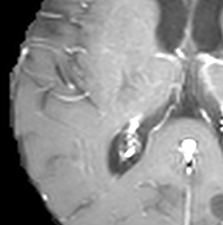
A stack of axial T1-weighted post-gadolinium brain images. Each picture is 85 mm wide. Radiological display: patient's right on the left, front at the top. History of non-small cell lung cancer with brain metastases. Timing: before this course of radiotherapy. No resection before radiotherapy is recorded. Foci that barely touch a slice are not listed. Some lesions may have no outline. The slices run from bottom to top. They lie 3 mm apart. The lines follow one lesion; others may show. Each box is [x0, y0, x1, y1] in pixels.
Slice 1: the lesion has no outline here.
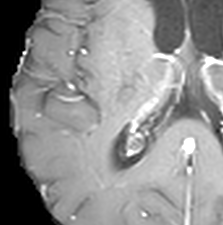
Slice 2: 5 × 4 mm, faint, box [36, 67, 49, 78].
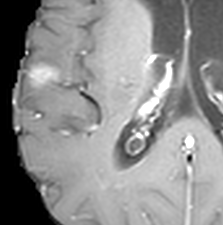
Slice 3: 12 × 10 mm, box [28, 64, 59, 88].
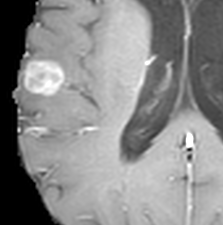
Slice 4: 17 × 15 mm, with a necrotic core, box [23, 59, 65, 96].
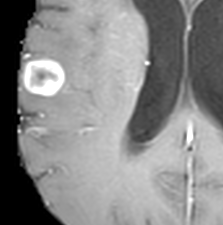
Slice 5: 18 × 16 mm, with a necrotic core, box [20, 59, 65, 96].
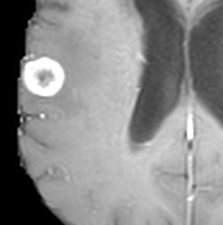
Slice 6: 18 × 16 mm, with a necrotic core, box [20, 56, 65, 96].
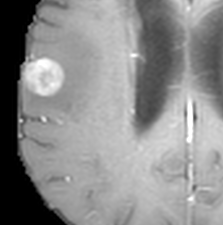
Slice 7: 16 × 16 mm, box [23, 56, 65, 96].
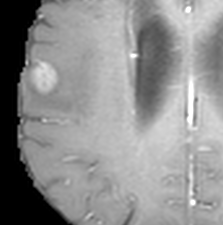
Slice 8: 13 × 11 mm, box [30, 62, 57, 93].
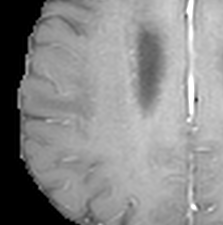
Slice 9: the lesion has no outline here.
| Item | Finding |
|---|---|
| Lesion | metastasis in the right frontoparietal region |
| Size | 18 × 16 mm axial, 20 mm high, 2.8 mL |
| Necrotic core | 17% |